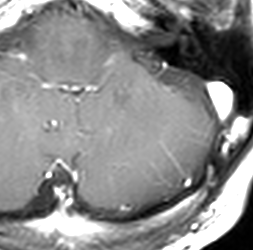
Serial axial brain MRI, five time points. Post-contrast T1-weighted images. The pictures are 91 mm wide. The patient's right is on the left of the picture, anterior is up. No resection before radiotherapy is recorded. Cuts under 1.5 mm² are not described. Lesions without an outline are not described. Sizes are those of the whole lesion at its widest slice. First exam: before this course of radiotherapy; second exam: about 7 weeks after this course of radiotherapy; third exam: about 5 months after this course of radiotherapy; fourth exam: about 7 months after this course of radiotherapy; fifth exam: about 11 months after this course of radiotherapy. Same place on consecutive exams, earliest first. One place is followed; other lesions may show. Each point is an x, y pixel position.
First exam: no lesion outlined at this place.
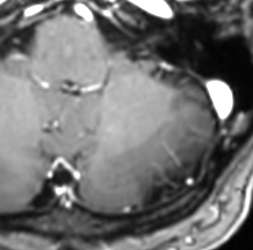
Second exam: no lesion outlined at this place.
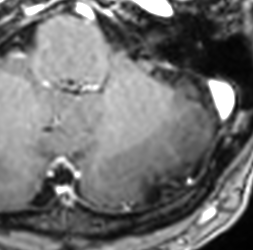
Third exam: no lesion outlined at this place.
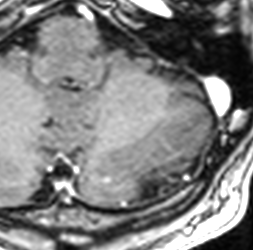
Fourth exam: no lesion outlined at this place.
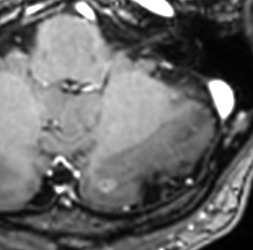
Fifth exam: 8 × 6 mm, 0.17 mL, (107, 186).
- The images follow a metastasis in the left cerebellar hemisphere.
- On the second exam, it has no outline yet.
- On the third exam, it has no outline yet.
- On the fourth exam, it has no outline yet.
- On the fifth exam, it has newly appeared (8 mm).